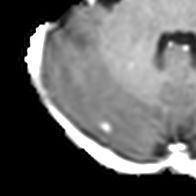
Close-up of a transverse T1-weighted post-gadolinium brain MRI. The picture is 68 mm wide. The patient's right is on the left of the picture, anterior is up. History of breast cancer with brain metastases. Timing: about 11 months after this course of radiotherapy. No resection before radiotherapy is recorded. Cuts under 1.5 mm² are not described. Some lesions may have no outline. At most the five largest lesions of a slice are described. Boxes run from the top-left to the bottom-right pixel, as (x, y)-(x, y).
An enhancing nodule near the tentorium on the right measures 7 × 6 mm. In the picture: box (97, 119)-(114, 134).